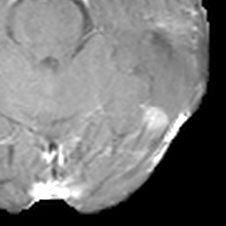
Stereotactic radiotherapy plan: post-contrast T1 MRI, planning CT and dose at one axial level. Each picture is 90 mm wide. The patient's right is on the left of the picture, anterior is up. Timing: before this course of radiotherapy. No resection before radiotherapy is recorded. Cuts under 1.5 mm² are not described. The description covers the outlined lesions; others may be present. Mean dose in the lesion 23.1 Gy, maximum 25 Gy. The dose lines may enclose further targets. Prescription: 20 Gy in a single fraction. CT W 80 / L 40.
Near the tentorium on the left there is an enhancing metastasis, 15 × 11 mm.
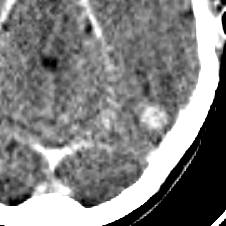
Planning CT at the same level.
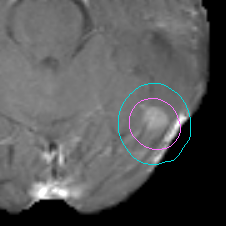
MRI with isodose lines: the magenta line is the prescription dose and the cyan line half of it.
{"prescription line": "encloses all or nearly all of the lesion on this slice", "covered by the prescription dose": "89% of the volume", "half-dose region": "32 × 29 mm"}